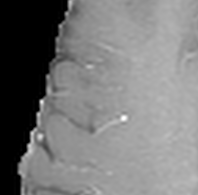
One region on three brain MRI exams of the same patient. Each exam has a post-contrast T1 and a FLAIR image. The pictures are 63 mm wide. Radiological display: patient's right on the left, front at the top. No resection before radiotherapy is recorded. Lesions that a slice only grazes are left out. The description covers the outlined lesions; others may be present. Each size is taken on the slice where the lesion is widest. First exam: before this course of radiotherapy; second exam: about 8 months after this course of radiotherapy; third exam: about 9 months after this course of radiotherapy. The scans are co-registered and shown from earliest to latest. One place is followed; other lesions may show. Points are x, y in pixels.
First exam: no lesion outlined at this place.
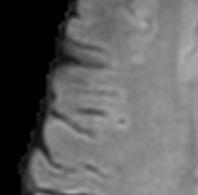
First exam, FLAIR image.
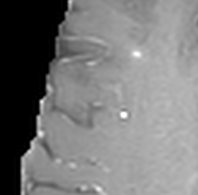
Second exam: 5 × 3 mm, 0.07 mL, (134, 53).
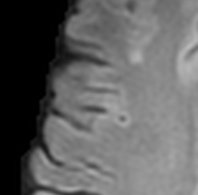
Second exam, FLAIR: edema 14 × 8 mm at this level, 0.44 mL in all.
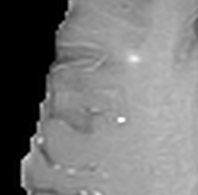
Third exam: 4 mm, 0.05 mL, (133, 59).
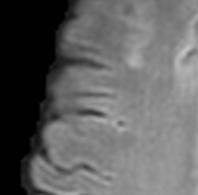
Third exam, FLAIR: edema 9 × 7 mm at this level, 0.21 mL in all.
The images follow a lesion in the right frontal lobe. On the second exam, it has newly appeared (5 mm). On the third exam, it measures 4 mm, previously 5 mm (volume 0.07 to 0.05 mL).